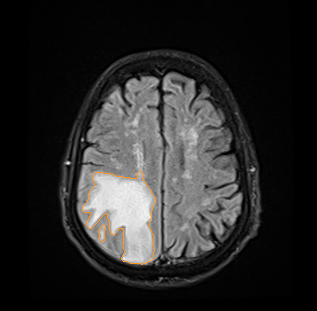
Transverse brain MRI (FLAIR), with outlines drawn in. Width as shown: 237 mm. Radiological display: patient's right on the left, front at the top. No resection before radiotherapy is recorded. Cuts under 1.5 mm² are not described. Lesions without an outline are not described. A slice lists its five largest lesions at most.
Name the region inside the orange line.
FLAIR-bright signal (edema or treatment change), covering 22.8 cm² of this slice.